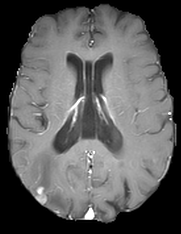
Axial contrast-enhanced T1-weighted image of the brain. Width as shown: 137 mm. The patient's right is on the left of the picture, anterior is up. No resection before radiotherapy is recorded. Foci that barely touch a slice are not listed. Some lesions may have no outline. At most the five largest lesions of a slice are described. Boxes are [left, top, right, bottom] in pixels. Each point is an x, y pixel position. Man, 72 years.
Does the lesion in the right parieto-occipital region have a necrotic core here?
No necrotic core is outlined in it.
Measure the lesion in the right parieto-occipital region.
About 14 × 9 mm.
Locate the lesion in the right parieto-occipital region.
Box [35, 186, 47, 204].